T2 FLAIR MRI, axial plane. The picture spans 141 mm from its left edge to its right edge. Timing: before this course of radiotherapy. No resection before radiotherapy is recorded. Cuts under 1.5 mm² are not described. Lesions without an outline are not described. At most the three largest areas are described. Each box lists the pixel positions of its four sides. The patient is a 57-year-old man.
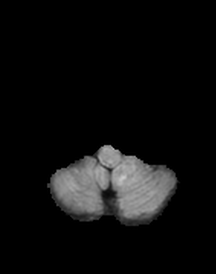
Edema of 17 × 10 mm surrounds a 10 × 8 mm lesion in the left medial cerebellum. Extent of the bright signal: box left=113, top=165, right=134, bottom=185.